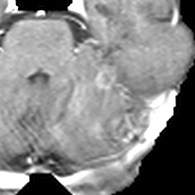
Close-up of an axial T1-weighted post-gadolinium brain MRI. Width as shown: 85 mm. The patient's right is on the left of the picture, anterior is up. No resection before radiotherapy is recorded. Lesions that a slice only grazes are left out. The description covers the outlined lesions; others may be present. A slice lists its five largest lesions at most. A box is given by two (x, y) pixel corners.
There is a lesion in the left posterior fossa, measuring 11 × 9 mm. It is faint on this slice. Location in the picture: box (95, 62)-(116, 86).